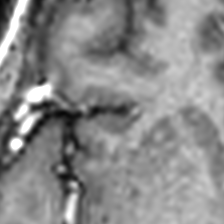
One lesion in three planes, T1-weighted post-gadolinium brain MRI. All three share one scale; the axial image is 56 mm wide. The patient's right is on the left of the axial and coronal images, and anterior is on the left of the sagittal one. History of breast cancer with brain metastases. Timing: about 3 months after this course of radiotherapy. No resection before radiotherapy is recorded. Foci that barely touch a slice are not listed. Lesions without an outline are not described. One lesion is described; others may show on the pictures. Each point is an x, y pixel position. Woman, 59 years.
Axial: 5 × 4 mm, (113, 143).
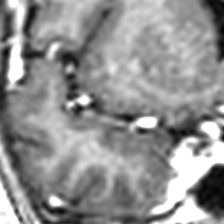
Coronal: 5 mm, faint, (111, 66).
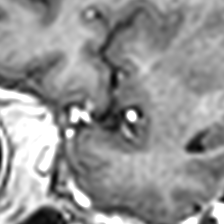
Sagittal: 6 × 4 mm, (143, 66).
There is a metastasis in the right insular region. It measures 5 × 4 mm in the axial plane and 4 mm in total height, with a volume of 0.05 mL.